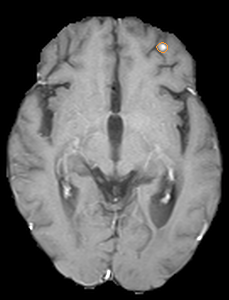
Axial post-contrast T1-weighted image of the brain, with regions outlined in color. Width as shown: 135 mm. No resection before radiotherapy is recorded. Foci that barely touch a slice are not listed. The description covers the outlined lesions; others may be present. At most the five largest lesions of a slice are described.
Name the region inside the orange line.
There is an enhancing lesion at the surface of the left frontal lobe, measuring 6 × 5 mm.